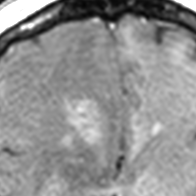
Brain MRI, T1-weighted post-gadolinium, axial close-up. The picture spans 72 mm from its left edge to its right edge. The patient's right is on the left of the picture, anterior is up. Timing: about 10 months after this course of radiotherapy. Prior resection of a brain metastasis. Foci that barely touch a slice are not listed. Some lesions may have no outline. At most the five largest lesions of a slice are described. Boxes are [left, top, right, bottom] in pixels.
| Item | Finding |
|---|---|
| Lesion 1 | enhancing mass in the right cerebral hemisphere, 22 × 19 mm; box [61, 97, 105, 151] |
| Lesion 2 | metastasis in the left cerebral hemisphere, 6 × 4 mm; box [151, 120, 163, 135] |